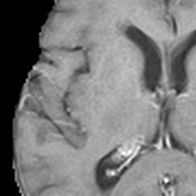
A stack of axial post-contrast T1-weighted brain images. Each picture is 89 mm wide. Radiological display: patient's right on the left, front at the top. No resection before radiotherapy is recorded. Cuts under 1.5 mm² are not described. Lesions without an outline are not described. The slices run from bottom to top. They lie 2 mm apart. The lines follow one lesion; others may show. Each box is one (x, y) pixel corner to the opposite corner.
Slice 1: the lesion has no outline here.
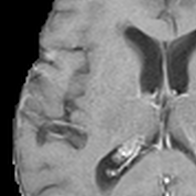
Slice 2: 6 × 6 mm, faint, box (43, 50) to (57, 61).
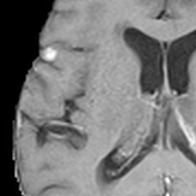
Slice 3: 8 × 7 mm, box (41, 45) to (57, 61).
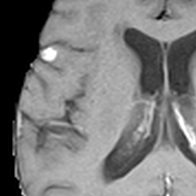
Slice 4: 6 × 6 mm, box (43, 48) to (57, 61).
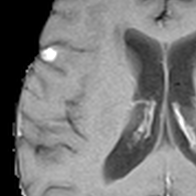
Slice 5: 7 × 6 mm, box (42, 48) to (57, 61).
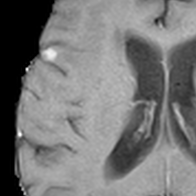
Slice 6: 8 × 7 mm, box (41, 48) to (57, 61).
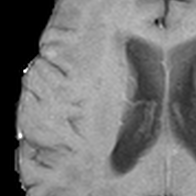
Slice 7: 6 × 5 mm, faint, box (45, 48) to (59, 59).
{"lesion": "enhancing lesion in the right frontal lobe", "size": "8 × 7 mm axial, 12 mm high, 0.35 mL"}